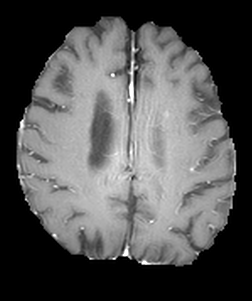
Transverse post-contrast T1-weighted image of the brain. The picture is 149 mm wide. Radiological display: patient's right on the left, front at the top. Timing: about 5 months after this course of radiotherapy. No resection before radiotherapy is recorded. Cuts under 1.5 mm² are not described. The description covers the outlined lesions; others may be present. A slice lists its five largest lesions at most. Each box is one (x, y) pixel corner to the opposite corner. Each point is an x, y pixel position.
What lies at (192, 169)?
In the left frontoparietal region there is an enhancing lesion, 3 mm.
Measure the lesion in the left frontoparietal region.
About 3 mm.